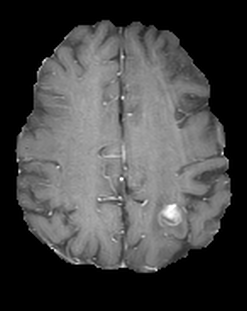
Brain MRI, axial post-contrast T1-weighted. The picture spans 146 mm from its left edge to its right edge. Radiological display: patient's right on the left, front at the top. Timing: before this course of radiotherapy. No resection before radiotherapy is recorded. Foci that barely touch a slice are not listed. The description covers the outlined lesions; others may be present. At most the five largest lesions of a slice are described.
There is an enhancing metastasis in the left parietal lobe, measuring 16 × 15 mm. It is partly non-enhancing, probably from necrosis.